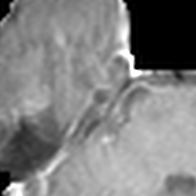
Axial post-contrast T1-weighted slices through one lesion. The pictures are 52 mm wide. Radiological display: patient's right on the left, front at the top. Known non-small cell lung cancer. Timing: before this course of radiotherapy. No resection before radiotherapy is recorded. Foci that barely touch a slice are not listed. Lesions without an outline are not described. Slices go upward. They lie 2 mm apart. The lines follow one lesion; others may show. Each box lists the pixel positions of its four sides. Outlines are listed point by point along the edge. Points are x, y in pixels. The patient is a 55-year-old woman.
Slice 1: the lesion has no outline here.
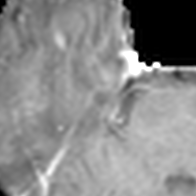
Slice 2: 4 mm, faint, box left=100, top=70, right=112, bottom=85.
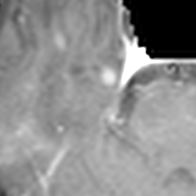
Slice 3: 5 × 4 mm, outline (108, 65) (115, 71) (113, 85) (105, 85) (100, 79) (101, 70).
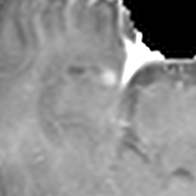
Slice 4: 5 mm, box left=100, top=68, right=116, bottom=85.
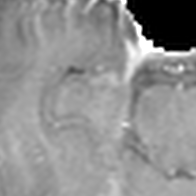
Slice 5: 2 mm, faint, box left=108, top=74, right=115, bottom=81.
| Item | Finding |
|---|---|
| Lesion | enhancing nodule in the right temporal lobe |
| Size | 5 × 4 mm axial, 8 mm high, 0.09 mL |